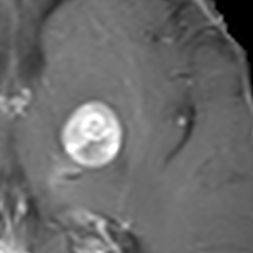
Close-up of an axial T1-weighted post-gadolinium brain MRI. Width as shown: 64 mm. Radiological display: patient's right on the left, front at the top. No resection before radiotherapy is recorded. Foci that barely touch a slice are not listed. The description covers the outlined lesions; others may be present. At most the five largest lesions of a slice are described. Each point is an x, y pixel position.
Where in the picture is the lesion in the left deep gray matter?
(94, 136).
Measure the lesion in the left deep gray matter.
About 19 × 18 mm.
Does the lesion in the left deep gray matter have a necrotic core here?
Yes, a necrotic core is outlined in it.